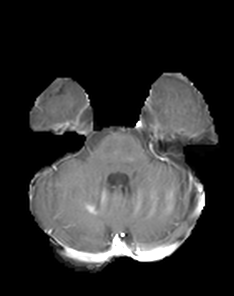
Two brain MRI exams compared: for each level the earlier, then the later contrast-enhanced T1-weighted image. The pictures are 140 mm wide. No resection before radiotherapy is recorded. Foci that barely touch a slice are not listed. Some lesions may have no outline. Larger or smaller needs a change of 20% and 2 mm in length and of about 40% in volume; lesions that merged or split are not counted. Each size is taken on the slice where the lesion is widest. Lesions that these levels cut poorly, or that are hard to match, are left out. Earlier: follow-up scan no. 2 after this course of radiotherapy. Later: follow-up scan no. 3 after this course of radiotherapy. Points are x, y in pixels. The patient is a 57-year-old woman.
Level 1, earlier: lesion in the right cerebellar hemisphere, 10 mm, (90, 209).
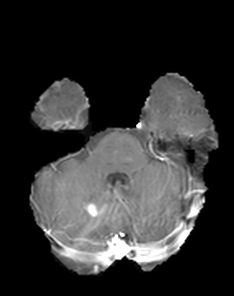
Level 1, later: the lesion in the right cerebellar hemisphere measures 10 mm against 10 mm before (volume 0.23 to 0.49 mL), (91, 208).
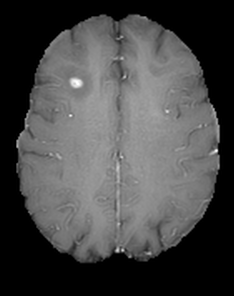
Level 2, earlier: lesion in the right frontal lobe, 10 mm, (75, 82).
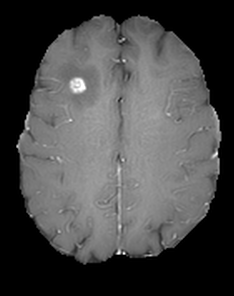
Level 2, later: the lesion in the right frontal lobe has grown from 10 to 13 mm, (77, 86).
Outlined metastases on the whole exam: two earlier, two now. Their total volume went from 0.77 to 1.7 mL. Among the lesions described: one larger.